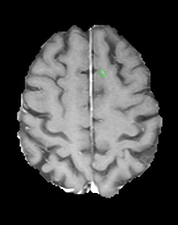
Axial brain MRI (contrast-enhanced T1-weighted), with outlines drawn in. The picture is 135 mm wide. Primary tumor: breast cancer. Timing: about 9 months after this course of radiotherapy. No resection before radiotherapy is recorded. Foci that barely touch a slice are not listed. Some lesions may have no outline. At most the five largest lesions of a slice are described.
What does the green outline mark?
There is a lesion in the left frontal lobe, measuring 5 mm. It is faint on this slice.